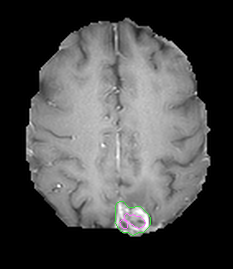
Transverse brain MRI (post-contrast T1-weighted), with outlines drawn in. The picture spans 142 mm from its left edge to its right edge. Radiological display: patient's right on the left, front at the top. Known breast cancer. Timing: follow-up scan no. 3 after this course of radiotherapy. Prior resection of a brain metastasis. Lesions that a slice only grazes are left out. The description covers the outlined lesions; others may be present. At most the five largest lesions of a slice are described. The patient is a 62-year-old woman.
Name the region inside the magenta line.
The non-enhancing core, 13 × 7 mm.
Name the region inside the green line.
There is enhancing tissue at the site of surgery in the left parietal lobe, measuring 24 × 19 mm. Its center does not enhance.